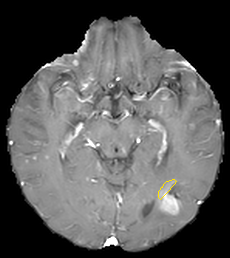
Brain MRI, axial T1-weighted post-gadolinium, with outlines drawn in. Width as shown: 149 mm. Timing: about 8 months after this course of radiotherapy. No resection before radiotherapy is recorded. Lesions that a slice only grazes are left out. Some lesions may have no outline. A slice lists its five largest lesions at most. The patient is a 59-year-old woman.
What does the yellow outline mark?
There is a faint lesion in the left cerebral hemisphere, measuring 15 × 5 mm.